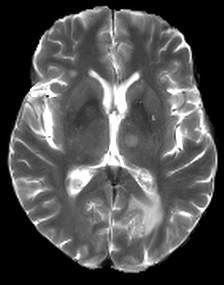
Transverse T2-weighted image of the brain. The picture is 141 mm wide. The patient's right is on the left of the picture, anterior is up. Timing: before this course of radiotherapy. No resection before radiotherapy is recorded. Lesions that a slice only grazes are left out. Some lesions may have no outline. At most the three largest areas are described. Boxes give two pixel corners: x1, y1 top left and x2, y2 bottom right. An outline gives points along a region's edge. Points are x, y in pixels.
{"edema 1": "29 × 24 mm in the left parieto-occipital region; box x1=128 y1=192 x2=163 y2=238", "edema 2": "12 × 8 mm in the left deep gray matter; outline 125,132 134,132 129,133 127,135 127,141 130,144 134,146 136,146 134,149 129,149 126,147 123,141 123,135"}